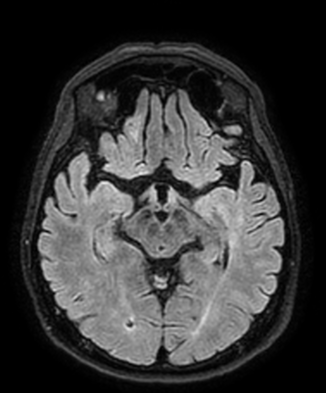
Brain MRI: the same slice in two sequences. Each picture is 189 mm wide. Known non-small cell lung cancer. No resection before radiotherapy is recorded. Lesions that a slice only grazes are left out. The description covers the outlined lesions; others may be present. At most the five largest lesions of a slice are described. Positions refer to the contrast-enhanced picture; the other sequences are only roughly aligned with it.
T2 FLAIR image.
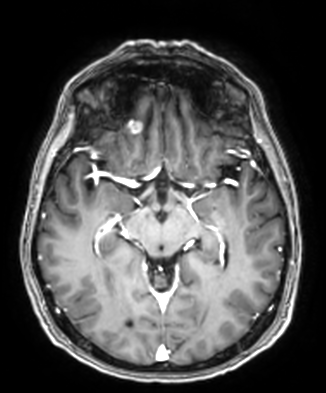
Contrast-enhanced T1-weighted image.
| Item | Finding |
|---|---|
| Lesion 1 | metastasis in the right frontal lobe, 12 × 10 mm, edema 7 × 4 mm beside it |